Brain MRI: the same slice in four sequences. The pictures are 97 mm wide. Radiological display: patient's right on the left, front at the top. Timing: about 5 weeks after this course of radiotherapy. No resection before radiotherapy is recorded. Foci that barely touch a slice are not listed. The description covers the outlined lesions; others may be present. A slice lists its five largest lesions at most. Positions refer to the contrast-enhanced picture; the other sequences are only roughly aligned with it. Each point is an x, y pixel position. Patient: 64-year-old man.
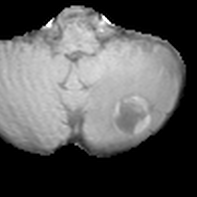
Unenhanced T1-weighted image.
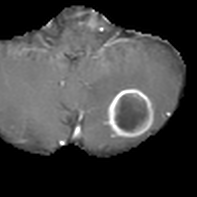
Contrast-enhanced T1-weighted image.
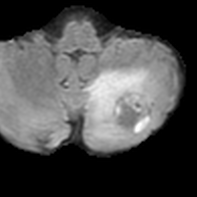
FLAIR image.
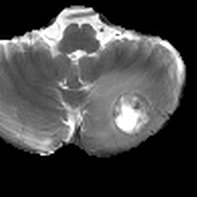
T2-weighted image.
{"lesion 1": "ring-enhancing metastasis in the left cerebellar hemisphere, 26 × 26 mm, rim-enhancing, edema 40 × 26 mm beside it; (130, 113)"}